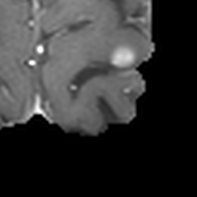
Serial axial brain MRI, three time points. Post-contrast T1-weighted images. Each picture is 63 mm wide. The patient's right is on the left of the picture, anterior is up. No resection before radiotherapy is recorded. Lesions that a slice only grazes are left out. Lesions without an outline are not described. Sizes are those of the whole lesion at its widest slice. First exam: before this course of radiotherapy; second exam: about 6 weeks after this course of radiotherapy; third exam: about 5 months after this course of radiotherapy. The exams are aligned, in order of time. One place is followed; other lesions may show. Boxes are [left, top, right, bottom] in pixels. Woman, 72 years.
First exam: 12 × 8 mm, 0.29 mL, box [111, 45, 136, 68].
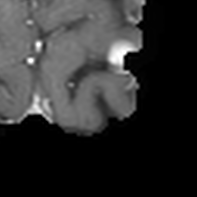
Second exam: 12 × 8 mm, 0.27 mL, box [108, 39, 133, 74].
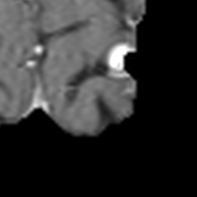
Third exam: 12 × 9 mm, 0.40 mL, box [105, 42, 133, 77].
Target: a lesion in the left frontoparietal region. On the second exam, it is about the same size (12 and 12 mm). On the third exam, it measures 12 mm against 12 mm before (volume 0.27 to 0.40 mL).